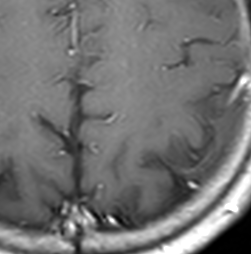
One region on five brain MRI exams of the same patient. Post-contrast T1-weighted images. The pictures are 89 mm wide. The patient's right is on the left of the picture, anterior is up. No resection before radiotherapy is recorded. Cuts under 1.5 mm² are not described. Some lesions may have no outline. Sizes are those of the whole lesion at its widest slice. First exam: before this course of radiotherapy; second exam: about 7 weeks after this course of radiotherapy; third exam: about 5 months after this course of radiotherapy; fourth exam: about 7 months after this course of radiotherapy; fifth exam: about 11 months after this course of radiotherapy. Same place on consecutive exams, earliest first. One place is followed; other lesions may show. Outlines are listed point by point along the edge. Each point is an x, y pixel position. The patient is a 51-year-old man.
First exam: no lesion outlined at this place.
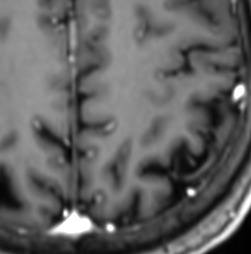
Second exam: no lesion outlined at this place.
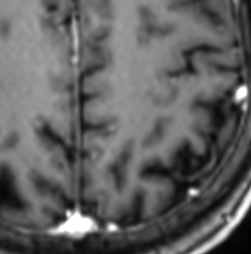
Third exam: no lesion outlined at this place.
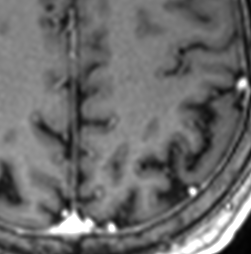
Fourth exam: no lesion outlined at this place.
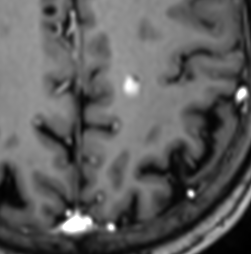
Fifth exam: 10 × 7 mm, 0.30 mL, outline 127,75 132,76 140,85 140,96 134,101 128,101 123,97 123,90 120,84.
- Target: a lesion in the left frontoparietal region.
- On the second exam, it has no outline yet.
- On the third exam, it has no outline yet.
- On the fourth exam, it has no outline yet.
- On the fifth exam, it has newly appeared (10 mm).